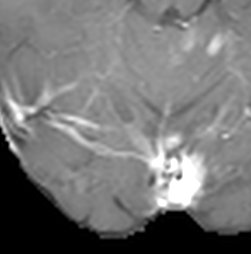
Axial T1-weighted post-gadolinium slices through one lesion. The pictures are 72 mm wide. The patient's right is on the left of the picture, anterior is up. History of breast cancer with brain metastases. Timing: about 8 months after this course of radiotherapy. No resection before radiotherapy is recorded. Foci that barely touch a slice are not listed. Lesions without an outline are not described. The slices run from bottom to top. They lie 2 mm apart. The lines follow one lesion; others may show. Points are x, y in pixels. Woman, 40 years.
Slice 1: the lesion has no outline here.
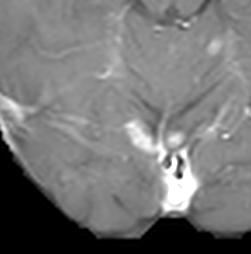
Slice 2: 15 × 6 mm, (139, 139).
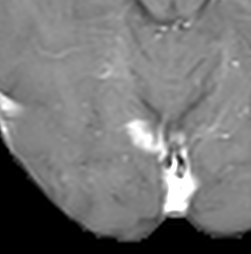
Slice 3: 16 × 9 mm, (151, 141).
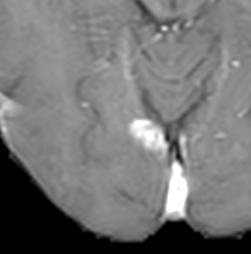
Slice 4: 14 × 8 mm, (144, 132).
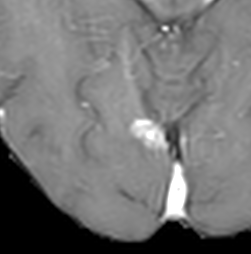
Slice 5: 13 × 8 mm, (146, 132).
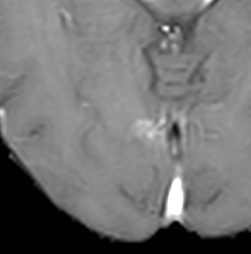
Slice 6: 12 × 6 mm, faint, (145, 133).
The images show an enhancing metastasis near the tentorium on the right. It measures 16 × 9 mm in the axial plane and 10 mm in total height, with a volume of 0.70 mL.